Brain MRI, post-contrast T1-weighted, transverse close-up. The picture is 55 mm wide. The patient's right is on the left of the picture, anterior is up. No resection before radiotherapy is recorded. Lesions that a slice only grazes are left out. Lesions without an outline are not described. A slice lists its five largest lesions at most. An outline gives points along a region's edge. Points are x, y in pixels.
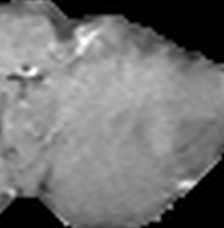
- There is a faint lesion in the left cerebellar hemisphere, measuring 10 × 8 mm. In the picture: outline 151,120 166,120 173,126 173,151 167,157 157,156 145,143 144,129.